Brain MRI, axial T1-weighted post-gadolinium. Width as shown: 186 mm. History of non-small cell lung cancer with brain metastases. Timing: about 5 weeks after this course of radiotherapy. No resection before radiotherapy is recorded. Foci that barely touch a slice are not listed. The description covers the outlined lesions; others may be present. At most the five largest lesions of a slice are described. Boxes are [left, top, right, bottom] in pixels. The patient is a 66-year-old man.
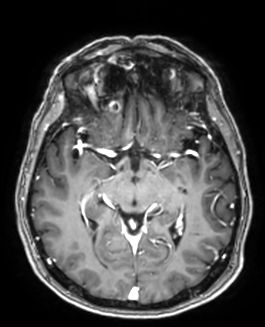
There is an enhancing metastasis in the right frontal lobe, measuring 11 × 10 mm. A necrotic, non-enhancing core lies within it. Position: box [108, 101, 122, 114].